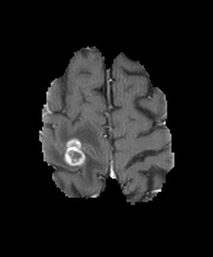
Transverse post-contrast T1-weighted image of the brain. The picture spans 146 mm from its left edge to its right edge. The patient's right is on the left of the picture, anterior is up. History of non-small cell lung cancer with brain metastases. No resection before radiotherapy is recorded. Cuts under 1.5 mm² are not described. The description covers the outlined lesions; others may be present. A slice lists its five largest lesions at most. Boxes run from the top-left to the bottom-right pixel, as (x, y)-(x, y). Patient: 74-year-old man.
Findings: In the right frontoparietal region there is an enhancing lesion, 20 × 16 mm. In the picture: box (65, 138)-(86, 166).
Impression: Enhancing mass in the right frontoparietal region.